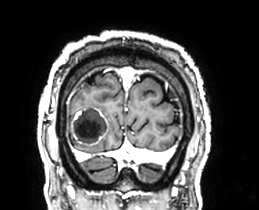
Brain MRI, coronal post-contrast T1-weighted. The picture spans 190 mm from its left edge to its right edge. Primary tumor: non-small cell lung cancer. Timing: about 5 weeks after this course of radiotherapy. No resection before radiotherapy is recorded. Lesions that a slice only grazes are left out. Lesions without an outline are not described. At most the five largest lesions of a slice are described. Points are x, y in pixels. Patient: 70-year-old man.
{"lesion 1": "ring-enhancing lesion in the right parieto-occipital region, 29 × 27 mm, rim-enhancing; (88, 126)"}